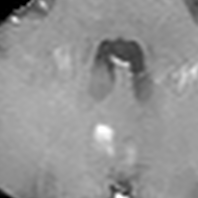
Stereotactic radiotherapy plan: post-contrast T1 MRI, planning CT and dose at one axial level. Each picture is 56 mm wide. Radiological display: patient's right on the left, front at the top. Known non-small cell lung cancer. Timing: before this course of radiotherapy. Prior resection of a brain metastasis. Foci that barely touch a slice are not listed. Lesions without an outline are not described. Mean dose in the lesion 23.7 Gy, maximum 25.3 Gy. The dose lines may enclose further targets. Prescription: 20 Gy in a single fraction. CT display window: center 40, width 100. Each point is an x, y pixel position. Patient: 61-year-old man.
A metastasis, 10 × 8 mm, lies in the right medial cerebellum. Position: (103, 135).
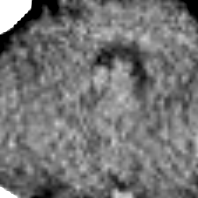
Planning CT at the same level.
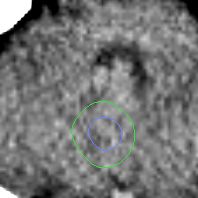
CT with isodose lines: the blue line is the prescription dose and the green line half of it.
The prescription line encloses all or nearly all of the lesion on this slice. The prescription dose covers 93% of the lesion's volume. The half-dose line encloses 19 × 18 mm on this slice.